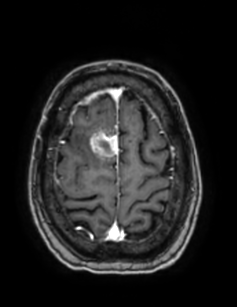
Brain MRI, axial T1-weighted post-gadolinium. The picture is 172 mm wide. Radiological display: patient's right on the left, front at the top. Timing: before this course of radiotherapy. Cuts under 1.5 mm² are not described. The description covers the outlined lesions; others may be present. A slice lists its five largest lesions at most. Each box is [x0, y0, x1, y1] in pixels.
{"lesion 1": "enhancing mass in the right frontal lobe, 23 × 20 mm, necrotic center; box [89, 129, 117, 160]"}